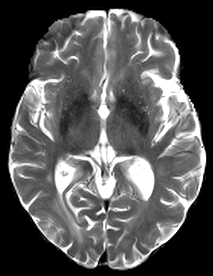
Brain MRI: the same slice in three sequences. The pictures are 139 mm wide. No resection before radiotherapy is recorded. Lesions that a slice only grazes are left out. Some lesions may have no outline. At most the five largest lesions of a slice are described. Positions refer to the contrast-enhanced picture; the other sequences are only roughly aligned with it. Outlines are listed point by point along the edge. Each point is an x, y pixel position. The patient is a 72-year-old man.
T2-weighted image.
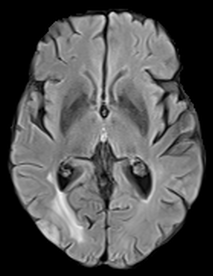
FLAIR image.
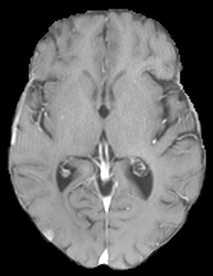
Contrast-enhanced T1-weighted image.
- An enhancing lesion at the surface of the right parieto-occipital region measures 10 × 7 mm. Bright T2/FLAIR signal (edema or treatment change) of 21 × 10 mm surrounds it. In the picture: outline (44, 229) (52, 229) (54, 231) (55, 237) (53, 241) (44, 236).